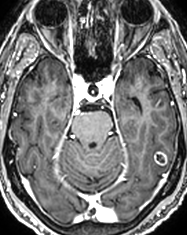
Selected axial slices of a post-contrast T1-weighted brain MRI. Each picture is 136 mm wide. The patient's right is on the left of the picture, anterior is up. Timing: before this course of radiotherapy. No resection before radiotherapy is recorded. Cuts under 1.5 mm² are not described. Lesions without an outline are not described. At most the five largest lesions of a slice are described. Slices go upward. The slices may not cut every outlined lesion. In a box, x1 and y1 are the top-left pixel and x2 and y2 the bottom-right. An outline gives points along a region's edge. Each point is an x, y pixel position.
Slice 1: Enhancing metastasis in the left temporal lobe, 14 × 11 mm, outline 160,150 168,154 168,165 165,167 160,167 153,161 154,152.
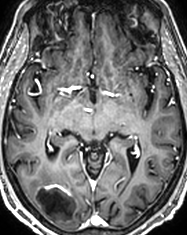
Slice 2: Ring-enhancing lesion in the right parieto-occipital region, 33 × 26 mm, outline 51,183 66,186 72,192 76,209 67,221 50,220 37,201 37,189.
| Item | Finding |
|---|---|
| Metastases | 2, total 12 mL |
| Largest by volume | 33 × 26 mm in the right parieto-occipital region |